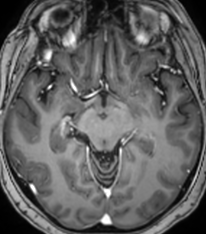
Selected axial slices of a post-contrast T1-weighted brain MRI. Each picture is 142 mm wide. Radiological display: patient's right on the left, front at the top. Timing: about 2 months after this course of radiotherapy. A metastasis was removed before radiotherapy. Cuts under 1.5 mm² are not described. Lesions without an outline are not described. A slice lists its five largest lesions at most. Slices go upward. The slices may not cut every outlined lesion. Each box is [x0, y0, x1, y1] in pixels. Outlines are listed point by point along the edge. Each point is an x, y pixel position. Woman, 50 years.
Slice 1: Metastasis at the surface of the right frontal region, 9 × 7 mm, outline 48,52 53,52 56,57 46,63 42,57; metastasis in the paramedian frontal region, 4 mm, box [102, 35, 107, 41].
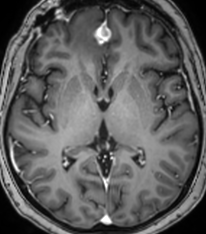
Slice 2: Metastasis in the paramedian frontal region, 18 × 16 mm, outline 104,20 112,30 113,40 98,47 92,38 92,31.
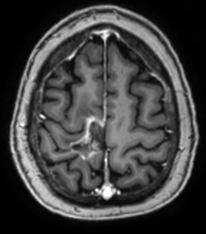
Slice 3: Enhancing tissue at the site of surgery over the right frontoparietal region, 33 × 22 mm, outline 90,115 99,115 104,120 104,127 101,127 96,122 94,122 90,128 91,139 96,143 97,147 101,149 101,153 99,155 94,156 88,161 83,161 78,155 71,155 71,148 69,145 70,142 77,141 85,133 85,119.
Two metastases are outlined on this exam, with a total volume of 2.4 mL. The largest by volume lies in the paramedian frontal region and measures 18 × 16 mm. Outlined tissue at the operated site over the right frontoparietal region measures 34 × 23 mm.